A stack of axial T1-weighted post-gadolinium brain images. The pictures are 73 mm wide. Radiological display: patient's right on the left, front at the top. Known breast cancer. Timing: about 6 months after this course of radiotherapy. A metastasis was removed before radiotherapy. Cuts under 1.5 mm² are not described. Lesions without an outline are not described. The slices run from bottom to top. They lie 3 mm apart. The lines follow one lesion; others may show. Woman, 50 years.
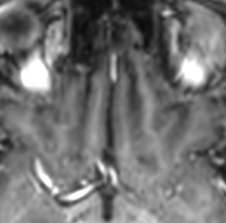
Slice 1: the lesion has no outline here.
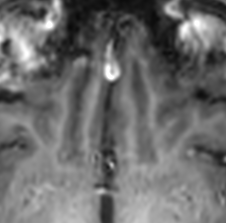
Slice 2: 12 × 7 mm.
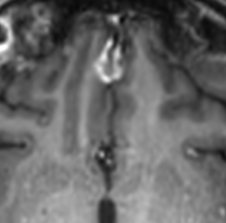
Slice 3: 15 × 12 mm.
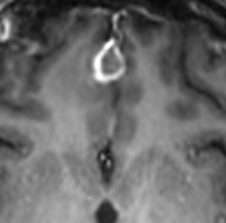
Slice 4: 16 × 12 mm, with a necrotic core.
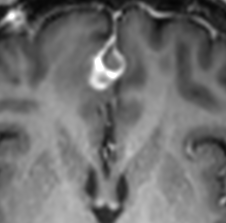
Slice 5: 20 × 13 mm, with a necrotic core.
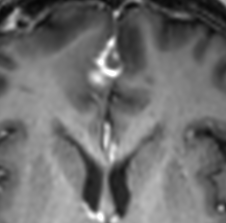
Slice 6: 19 × 13 mm.
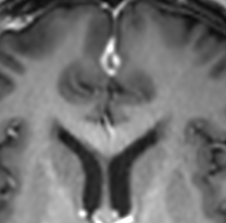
Slice 7: 12 × 7 mm.
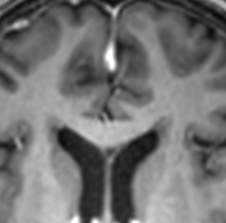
Slice 8: 8 × 5 mm.
{"lesion": "enhancing metastasis in the paramedian frontal region", "size": "20 × 13 mm axial, 20 mm high, 2.1 mL", "necrotic core": "11%"}